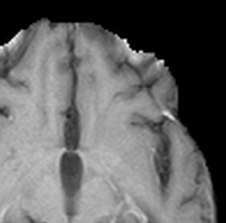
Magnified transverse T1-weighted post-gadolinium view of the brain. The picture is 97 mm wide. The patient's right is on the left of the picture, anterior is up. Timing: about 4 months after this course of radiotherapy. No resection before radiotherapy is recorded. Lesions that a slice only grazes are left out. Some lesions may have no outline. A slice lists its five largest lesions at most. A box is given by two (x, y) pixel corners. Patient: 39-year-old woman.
There is an enhancing metastasis at the surface of the left frontal lobe, measuring 5 mm. Position: box (129, 55)-(140, 64).